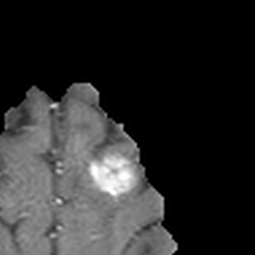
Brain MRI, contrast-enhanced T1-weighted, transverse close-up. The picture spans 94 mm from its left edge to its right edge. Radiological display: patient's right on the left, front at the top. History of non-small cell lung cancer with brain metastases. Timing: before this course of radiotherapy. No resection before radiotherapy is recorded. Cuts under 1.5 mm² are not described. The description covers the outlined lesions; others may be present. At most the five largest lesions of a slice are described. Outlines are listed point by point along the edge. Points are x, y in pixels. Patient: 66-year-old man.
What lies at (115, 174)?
An enhancing metastasis, 18 × 16 mm, lies in the left frontal lobe.
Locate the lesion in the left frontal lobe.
Outline (114, 153) (128, 156) (137, 168) (137, 180) (122, 198) (101, 190) (91, 177) (91, 162).
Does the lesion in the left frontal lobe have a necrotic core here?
No necrotic core is outlined in it.